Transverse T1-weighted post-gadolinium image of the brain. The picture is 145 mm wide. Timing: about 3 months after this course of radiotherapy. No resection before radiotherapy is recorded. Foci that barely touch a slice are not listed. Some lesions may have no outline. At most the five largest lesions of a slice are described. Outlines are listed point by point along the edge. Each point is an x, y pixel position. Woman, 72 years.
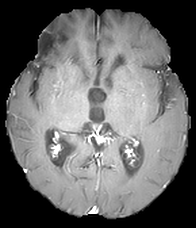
There is a plaque-like enhancing deposit over the right frontal region, measuring 20 × 14 mm. In the picture: outline 46,31 55,35 55,48 50,54 41,57 38,53 38,39 39,35.